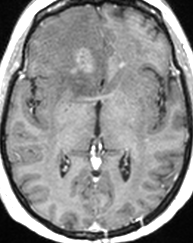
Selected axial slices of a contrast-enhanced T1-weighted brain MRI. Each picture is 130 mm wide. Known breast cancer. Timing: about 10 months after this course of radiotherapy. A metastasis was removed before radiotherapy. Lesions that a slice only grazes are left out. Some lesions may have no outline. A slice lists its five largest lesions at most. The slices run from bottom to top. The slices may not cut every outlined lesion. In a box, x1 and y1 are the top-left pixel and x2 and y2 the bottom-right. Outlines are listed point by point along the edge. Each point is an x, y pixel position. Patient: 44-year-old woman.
Slice 1: Enhancing lesion in the right cerebral hemisphere, 22 × 18 mm; enhancing lesion in the left cerebral hemisphere, 6 × 5 mm.
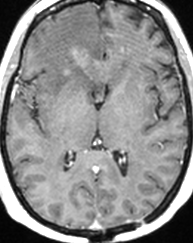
Slice 2: Poorly enhancing lesion in the right subinsular region, 7 × 7 mm, box x1=62 y1=68 x2=72 y2=77; metastasis in the right cerebral hemisphere, 18 × 14 mm.
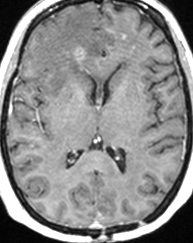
Slice 3: Metastasis in the right cerebral hemisphere, 15 × 12 mm; enhancing lesion in the left frontal lobe, 6 × 4 mm.
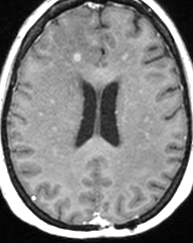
Slice 4: Enhancing lesion in the right cerebral hemisphere, 9 × 7 mm; lesion in the left frontal lobe, 7 × 6 mm, box x1=120 y1=53 x2=129 y2=62.
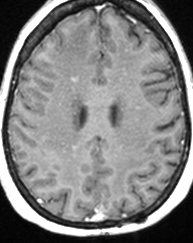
Slice 5: Poorly enhancing lesion in the right frontal lobe, 6 × 5 mm, box x1=71 y1=75 x2=78 y2=83.
The exam shows six outlined metastases, 3.6 mL in all. The largest by volume, 22 × 18 mm, is in the right cerebral hemisphere.